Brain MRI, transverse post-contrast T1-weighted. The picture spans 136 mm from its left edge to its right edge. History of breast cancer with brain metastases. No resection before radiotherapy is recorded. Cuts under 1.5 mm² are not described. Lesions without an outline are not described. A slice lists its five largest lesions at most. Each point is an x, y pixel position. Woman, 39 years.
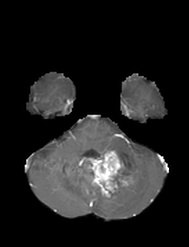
There is an enhancing mass in the left cerebellar hemisphere, measuring 44 × 34 mm. Position: (108, 173).